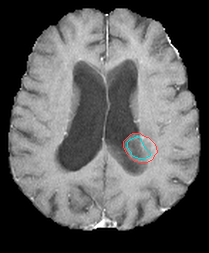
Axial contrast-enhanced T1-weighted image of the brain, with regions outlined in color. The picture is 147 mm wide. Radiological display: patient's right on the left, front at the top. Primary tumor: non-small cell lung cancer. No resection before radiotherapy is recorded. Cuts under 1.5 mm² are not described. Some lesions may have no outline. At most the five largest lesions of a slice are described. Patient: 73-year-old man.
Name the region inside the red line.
There is a lesion in the left frontoparietal region, measuring 24 × 19 mm. It enhances as a rim around a necrotic center.
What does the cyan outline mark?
The necrotic core, 18 × 13 mm.